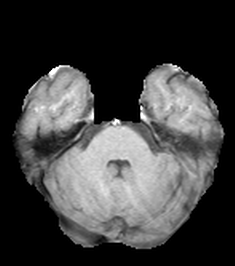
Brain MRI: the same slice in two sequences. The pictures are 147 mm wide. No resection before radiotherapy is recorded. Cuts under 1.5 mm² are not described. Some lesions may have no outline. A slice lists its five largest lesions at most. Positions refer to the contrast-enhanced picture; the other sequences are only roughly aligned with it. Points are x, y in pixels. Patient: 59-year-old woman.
Unenhanced T1-weighted image.
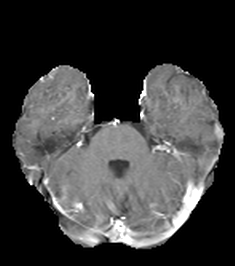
T1-weighted post-gadolinium image.
A metastasis, 10 × 7 mm, lies near the tentorium on the right. Position: (79, 206).